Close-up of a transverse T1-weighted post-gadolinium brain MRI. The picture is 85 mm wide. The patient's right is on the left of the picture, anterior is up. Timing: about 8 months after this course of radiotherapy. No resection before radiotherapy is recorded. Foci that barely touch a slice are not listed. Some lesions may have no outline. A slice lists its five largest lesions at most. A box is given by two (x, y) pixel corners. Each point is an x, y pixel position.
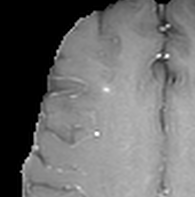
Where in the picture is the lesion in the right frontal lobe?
Box (102, 86)-(111, 93).
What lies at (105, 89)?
There is a metastasis in the right frontal lobe, measuring 4 mm.